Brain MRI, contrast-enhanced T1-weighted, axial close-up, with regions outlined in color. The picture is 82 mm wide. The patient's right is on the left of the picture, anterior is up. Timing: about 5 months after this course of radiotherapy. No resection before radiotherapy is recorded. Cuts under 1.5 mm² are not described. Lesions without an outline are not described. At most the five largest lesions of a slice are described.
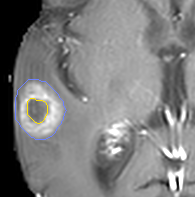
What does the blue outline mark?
An enhancing lesion, 26 × 21 mm, lies in the right temporal lobe. A necrotic, non-enhancing core lies within it.
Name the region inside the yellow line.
The necrotic core, 11 × 9 mm.